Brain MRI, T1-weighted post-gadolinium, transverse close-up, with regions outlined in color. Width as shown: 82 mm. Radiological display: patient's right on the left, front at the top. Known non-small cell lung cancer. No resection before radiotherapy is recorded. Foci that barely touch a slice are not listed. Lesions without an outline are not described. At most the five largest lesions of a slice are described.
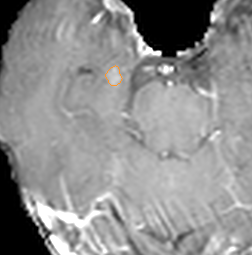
Orange: tumor.
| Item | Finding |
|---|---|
| Lesion 1 | enhancing nodule in the right temporal lobe, 6 × 5 mm |